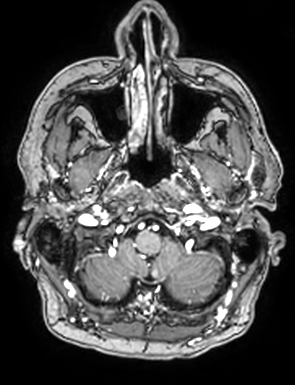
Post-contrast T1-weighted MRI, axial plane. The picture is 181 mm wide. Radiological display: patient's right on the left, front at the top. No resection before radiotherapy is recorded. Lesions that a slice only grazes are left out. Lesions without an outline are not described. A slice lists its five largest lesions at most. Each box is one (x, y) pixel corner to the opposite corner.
Findings: In the cerebellum near the midline there is an enhancing metastasis, 5 × 4 mm. In the picture: box (151, 270) to (158, 278).
Impression: Enhancing lesion in the cerebellum near the midline.